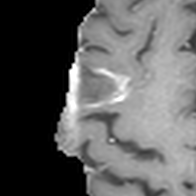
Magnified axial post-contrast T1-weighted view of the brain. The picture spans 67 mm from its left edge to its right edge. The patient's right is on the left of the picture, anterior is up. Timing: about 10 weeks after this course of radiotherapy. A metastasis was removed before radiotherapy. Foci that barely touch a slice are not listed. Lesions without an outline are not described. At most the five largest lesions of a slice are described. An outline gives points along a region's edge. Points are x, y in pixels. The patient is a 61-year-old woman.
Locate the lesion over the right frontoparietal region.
Outline 88,66 103,66 107,69 126,72 133,81 133,94 123,104 116,106 107,104 103,107 83,110 85,101 94,98 113,98 118,93 118,83 113,78 95,72 82,71.
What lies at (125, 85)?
There is enhancing tissue at the operated site over the right frontoparietal region, measuring 20 mm long and up to 5 mm thick.